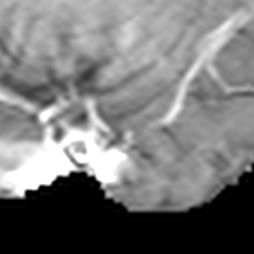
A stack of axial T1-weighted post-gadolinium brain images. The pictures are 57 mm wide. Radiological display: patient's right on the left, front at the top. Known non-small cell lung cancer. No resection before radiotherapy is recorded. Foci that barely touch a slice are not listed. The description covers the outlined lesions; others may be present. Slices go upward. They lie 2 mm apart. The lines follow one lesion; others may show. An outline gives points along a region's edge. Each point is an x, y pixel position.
Slice 1: the lesion has no outline here.
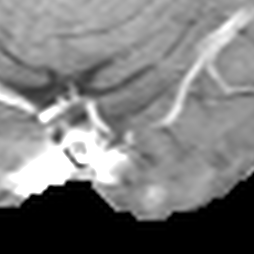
Slice 2: 6 × 6 mm, outline 152,184 166,194 167,201 158,211 148,212 141,206 140,198.
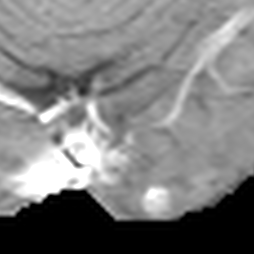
Slice 3: 8 × 7 mm, outline 147,185 161,185 171,195 172,209 167,215 151,216 141,206 140,193.
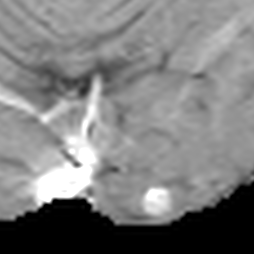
Slice 4: 8 × 8 mm, outline 152,185 165,185 172,192 172,209 165,216 151,216 141,206 141,195.
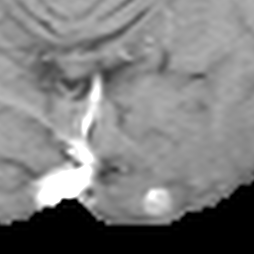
Slice 5: 7 × 6 mm, outline 153,189 164,189 172,197 170,208 161,216 151,216 145,210 145,196.
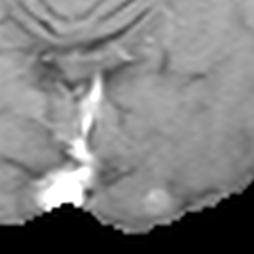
Slice 6: 7 × 6 mm, faint, outline 153,189 162,190 172,201 172,209 165,216 151,216 145,210 145,196.
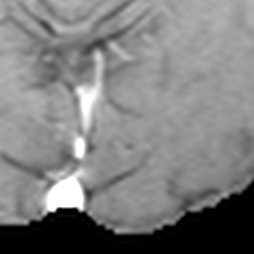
Slice 7: the lesion has no outline here.
There is an enhancing metastasis at the surface of the left occipital lobe. Overall size: 8 × 8 mm axially, 11 mm craniocaudally; volume 0.34 mL.